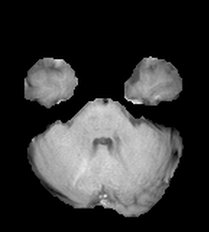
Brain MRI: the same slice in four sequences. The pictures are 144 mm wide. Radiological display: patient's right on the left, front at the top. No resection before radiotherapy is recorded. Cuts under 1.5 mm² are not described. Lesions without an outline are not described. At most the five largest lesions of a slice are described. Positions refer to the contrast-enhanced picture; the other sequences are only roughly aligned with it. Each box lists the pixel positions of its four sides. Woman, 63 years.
Pre-contrast T1-weighted image.
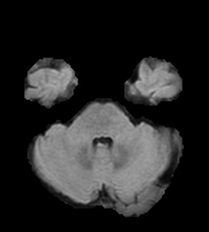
FLAIR image.
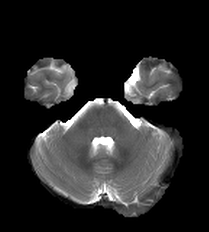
T2-weighted image.
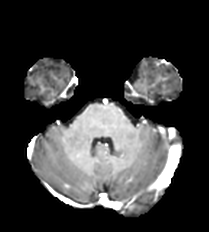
Contrast-enhanced T1-weighted image.
{"lesion 1": "enhancing nodule near the tentorium on the right, 6 × 4 mm, no edema outlined; box left=64, top=182, right=70, bottom=190"}